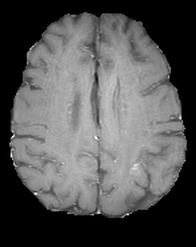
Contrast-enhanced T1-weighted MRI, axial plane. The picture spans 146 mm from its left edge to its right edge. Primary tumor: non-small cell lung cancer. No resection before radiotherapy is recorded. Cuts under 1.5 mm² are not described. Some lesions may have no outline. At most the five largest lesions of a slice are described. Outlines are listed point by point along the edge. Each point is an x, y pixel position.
- There is a faint lesion in the left parietal lobe, measuring 11 × 9 mm. Position: outline (136, 163) (140, 163) (143, 169) (143, 173) (141, 175) (129, 173) (130, 167) (133, 166).